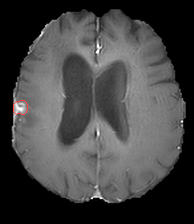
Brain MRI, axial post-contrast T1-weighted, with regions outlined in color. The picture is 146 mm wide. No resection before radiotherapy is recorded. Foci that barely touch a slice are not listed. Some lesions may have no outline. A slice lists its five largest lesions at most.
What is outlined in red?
An enhancing nodule in the right frontoparietal region measures 12 × 11 mm.